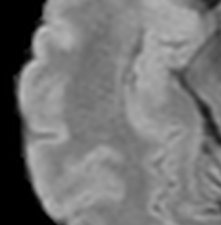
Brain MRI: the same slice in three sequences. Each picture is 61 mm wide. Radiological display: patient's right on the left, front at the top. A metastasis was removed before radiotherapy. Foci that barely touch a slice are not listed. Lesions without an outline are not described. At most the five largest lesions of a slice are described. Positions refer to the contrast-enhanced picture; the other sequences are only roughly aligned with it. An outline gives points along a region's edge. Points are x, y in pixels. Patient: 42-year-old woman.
T2 FLAIR image.
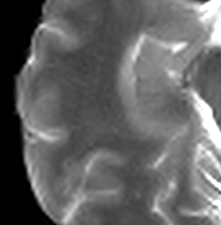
T2-weighted image.
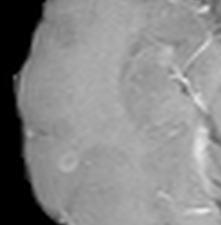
Post-contrast T1-weighted image.
A faint lesion in the right temporal lobe measures 8 × 6 mm. No surrounding edema is seen on this slice. Position: outline 64,149 74,151 80,161 71,175 58,177 55,157.